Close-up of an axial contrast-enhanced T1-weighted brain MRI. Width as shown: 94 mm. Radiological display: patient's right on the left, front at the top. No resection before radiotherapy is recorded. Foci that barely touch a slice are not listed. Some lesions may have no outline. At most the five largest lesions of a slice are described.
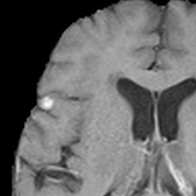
- An enhancing lesion in the right frontal lobe measures 8 × 7 mm.